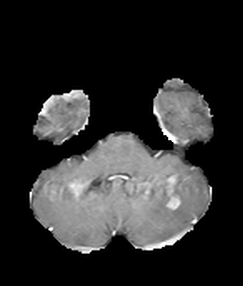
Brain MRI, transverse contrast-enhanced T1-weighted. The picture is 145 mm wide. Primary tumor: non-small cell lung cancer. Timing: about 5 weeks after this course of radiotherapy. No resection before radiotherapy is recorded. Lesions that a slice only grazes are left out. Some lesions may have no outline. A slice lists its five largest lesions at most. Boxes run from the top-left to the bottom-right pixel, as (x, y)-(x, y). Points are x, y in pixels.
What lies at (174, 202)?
In the left cerebellar hemisphere there is a metastasis, 23 × 12 mm.
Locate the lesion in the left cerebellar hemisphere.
Box (165, 174)-(182, 212).
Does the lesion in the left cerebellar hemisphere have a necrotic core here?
No necrotic core is outlined in it.